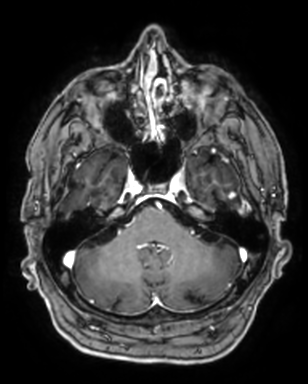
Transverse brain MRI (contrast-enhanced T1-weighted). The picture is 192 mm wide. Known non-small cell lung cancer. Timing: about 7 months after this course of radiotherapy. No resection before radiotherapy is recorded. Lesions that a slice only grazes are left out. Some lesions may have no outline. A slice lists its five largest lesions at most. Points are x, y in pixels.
In the left temporal lobe there is an enhancing lesion, 8 × 5 mm. Position: (232, 194).